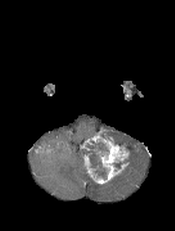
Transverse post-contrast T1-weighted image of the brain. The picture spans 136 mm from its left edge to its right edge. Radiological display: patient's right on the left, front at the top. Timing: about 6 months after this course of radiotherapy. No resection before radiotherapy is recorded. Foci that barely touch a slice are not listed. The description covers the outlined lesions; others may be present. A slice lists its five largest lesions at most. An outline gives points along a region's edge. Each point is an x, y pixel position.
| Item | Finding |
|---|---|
| Lesion 1 | enhancing lesion in the left cerebellar hemisphere, 41 × 38 mm, partly non-enhancing; outline 94,135 112,137 130,152 129,166 105,184 97,183 88,175 81,153 80,146 |